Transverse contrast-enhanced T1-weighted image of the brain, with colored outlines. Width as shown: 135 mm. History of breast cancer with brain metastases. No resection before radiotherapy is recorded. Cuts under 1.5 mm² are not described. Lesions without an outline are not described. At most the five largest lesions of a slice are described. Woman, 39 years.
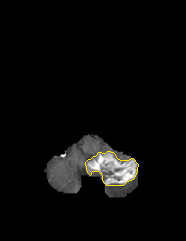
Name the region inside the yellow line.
In the left cerebellar hemisphere there is an enhancing lesion, 38 × 24 mm.